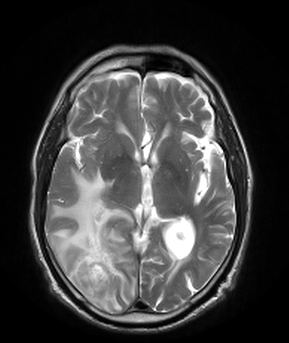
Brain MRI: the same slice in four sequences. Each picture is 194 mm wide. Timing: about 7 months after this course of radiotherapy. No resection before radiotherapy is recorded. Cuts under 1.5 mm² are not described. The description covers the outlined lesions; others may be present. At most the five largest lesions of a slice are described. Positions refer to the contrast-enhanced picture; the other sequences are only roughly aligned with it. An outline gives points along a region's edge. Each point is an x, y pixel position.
T2-weighted image.
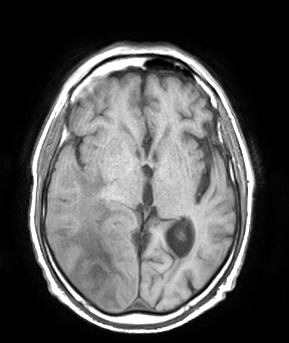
Pre-contrast T1-weighted image.
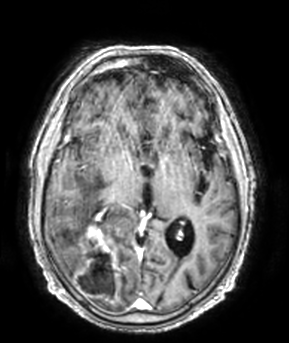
Post-contrast T1-weighted image.
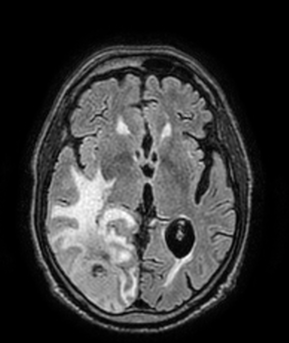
T2 FLAIR image.
{"lesion 1": "ring-enhancing metastasis in the right cerebral hemisphere, 58 × 38 mm, rim-enhancing, edema 76 × 60 mm; outline (90, 224) (113, 238) (119, 249) (119, 265) (125, 267) (121, 273) (120, 302) (116, 306) (102, 299) (84, 297) (71, 282) (78, 265) (84, 264) (77, 243)"}